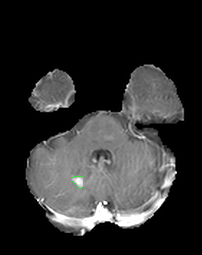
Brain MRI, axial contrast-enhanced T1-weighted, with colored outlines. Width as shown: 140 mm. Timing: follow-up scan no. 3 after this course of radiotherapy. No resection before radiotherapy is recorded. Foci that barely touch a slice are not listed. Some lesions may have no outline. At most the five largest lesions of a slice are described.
Green: tumor.
{"lesion 1": "enhancing metastasis in the right cerebellar hemisphere, 10 × 7 mm"}